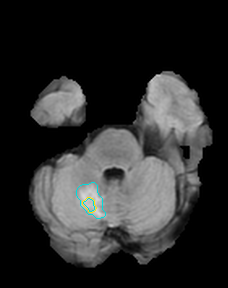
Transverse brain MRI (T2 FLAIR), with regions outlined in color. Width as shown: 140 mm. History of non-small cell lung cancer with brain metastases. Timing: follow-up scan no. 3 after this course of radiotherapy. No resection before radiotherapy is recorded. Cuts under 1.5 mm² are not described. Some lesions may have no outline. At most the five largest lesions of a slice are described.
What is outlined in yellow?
There is a lesion in the right cerebellar hemisphere, measuring 9 × 8 mm.
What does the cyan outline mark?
FLAIR-bright signal (edema or treatment change), covering 2.0 cm² of this slice.